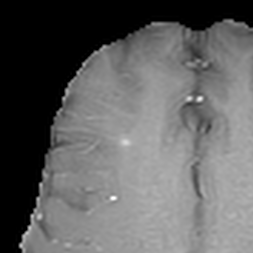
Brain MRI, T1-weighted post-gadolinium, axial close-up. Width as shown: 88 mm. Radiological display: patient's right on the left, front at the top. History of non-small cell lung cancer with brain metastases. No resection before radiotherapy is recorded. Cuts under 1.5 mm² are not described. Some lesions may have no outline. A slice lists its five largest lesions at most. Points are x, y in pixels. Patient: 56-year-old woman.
Findings: A poorly enhancing lesion in the right frontal lobe measures 4 mm. Location in the picture: (124, 143).
Impression: Faint lesion in the right frontal lobe.